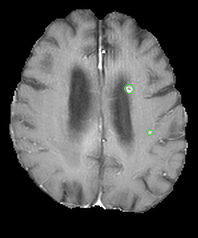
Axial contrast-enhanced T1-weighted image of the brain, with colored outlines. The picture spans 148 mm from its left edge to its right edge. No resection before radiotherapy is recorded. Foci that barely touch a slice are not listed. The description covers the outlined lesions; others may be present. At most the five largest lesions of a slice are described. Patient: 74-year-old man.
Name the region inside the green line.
There is an enhancing lesion in the left frontal lobe, measuring 6 × 6 mm. There is an enhancing nodule in the left frontoparietal region, measuring 4 mm.